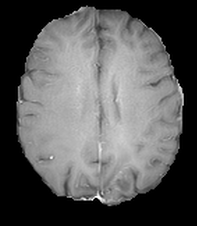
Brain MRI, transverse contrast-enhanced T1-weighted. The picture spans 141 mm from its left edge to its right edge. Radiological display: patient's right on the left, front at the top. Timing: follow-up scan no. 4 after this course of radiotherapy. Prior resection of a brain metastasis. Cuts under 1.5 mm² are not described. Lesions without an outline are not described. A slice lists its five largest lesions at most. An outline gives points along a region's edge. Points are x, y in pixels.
- Outlined tissue at the site of surgery in the left parieto-occipital region measures 20 × 17 mm. Its enhancement is faint at this level. Location in the picture: outline 124,167 129,168 130,171 127,174 132,179 132,192 129,194 122,194 112,188 110,185 112,178.